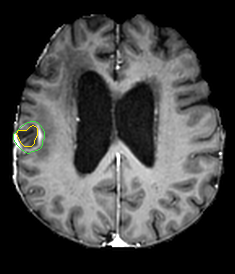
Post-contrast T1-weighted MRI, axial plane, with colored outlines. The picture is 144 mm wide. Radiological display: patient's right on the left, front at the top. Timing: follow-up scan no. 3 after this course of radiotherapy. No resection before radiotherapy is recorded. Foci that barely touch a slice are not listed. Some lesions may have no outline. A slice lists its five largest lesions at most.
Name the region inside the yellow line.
The necrotic core, 14 × 12 mm.
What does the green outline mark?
There is a centrally necrotic metastasis in the right frontoparietal region, measuring 20 × 18 mm. It enhances as a rim around a necrotic center.